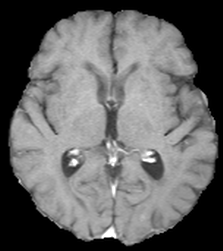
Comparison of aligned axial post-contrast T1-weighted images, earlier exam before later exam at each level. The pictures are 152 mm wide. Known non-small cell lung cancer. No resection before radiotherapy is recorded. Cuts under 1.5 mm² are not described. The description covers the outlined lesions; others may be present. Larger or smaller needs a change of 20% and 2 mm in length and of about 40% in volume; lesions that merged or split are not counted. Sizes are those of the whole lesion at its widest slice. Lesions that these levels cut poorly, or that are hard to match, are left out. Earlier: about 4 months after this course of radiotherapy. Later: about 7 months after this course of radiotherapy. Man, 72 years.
Level 1, earlier: lesion in the left parieto-occipital region, 6 mm, faint.
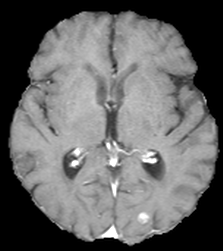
Level 1, later: the lesion in the left parieto-occipital region increased from 6 to 10 mm (volume 0.13 to 0.60 mL).
Among the lesions described: one larger.